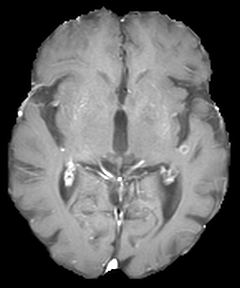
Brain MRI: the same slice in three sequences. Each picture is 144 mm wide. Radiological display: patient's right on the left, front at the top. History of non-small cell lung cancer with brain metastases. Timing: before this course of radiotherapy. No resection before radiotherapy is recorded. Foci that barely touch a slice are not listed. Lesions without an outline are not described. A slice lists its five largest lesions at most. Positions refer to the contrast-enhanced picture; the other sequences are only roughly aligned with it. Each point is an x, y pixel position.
Contrast-enhanced T1-weighted image.
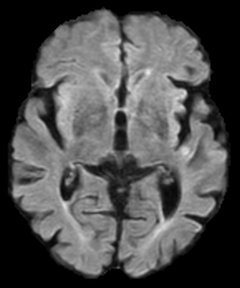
T2 FLAIR image.
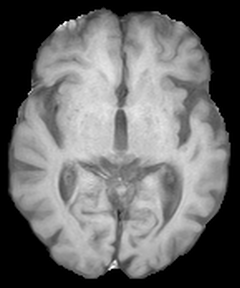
Pre-contrast T1-weighted image.
{"lesion 1": "lesion in the left temporo-insular region, 8 × 7 mm, faint; (184, 149)"}